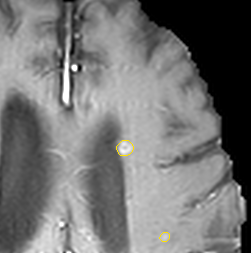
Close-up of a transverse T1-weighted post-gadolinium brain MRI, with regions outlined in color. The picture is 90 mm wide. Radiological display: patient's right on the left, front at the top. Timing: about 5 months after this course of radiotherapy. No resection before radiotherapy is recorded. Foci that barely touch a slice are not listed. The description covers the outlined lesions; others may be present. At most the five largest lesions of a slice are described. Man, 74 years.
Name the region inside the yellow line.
In the left frontal lobe there is an enhancing metastasis, 6 × 6 mm. A faint lesion, 4 mm, lies in the left frontoparietal region.